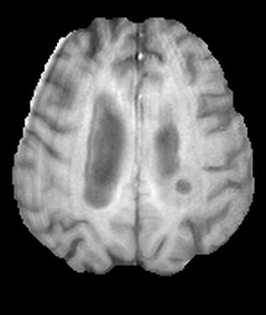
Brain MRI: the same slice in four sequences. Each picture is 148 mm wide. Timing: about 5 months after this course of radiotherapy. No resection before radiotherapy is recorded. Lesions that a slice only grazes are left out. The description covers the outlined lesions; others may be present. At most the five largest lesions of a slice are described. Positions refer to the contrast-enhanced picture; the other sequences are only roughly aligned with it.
Unenhanced T1-weighted image.
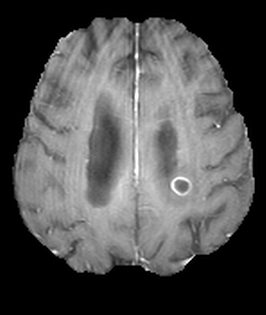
Contrast-enhanced T1-weighted image.
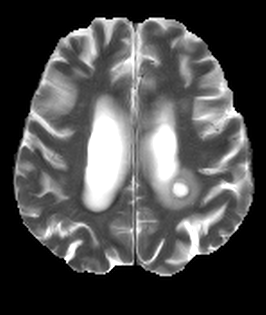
T2-weighted image.
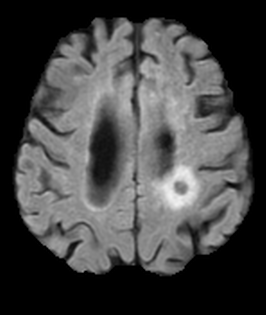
T2 FLAIR image.
An enhancing lesion, 14 × 13 mm, lies in the left frontoparietal region. It has a non-enhancing center. T2/FLAIR-bright signal around it, in keeping with edema, spans 30 × 30 mm.